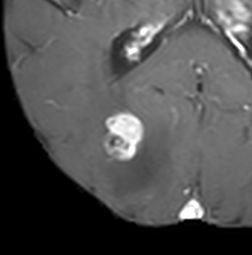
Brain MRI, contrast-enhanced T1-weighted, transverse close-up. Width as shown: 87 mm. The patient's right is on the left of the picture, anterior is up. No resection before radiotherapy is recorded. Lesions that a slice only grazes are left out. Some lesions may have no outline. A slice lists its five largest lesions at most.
{"lesion 1": "metastasis in the right parieto-occipital region, 17 × 15 mm"}